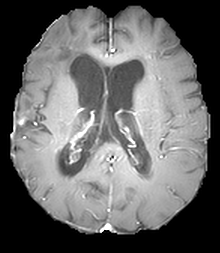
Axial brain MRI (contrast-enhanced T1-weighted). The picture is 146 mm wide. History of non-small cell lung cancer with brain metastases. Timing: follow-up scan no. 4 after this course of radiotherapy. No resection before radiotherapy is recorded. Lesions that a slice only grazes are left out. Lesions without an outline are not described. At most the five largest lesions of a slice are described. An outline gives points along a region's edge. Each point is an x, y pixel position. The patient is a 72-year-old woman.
Findings: In the right frontoparietal region there is an enhancing lesion, 8 × 6 mm. In the picture: outline 22,115 26,116 27,121 22,126 18,126 16,123 18,118. A faint lesion in the left parieto-occipital region measures 10 × 9 mm. Location in the picture: outline 128,185 138,192 131,201 127,201 124,193.
Impression: Multiple brain metastases.